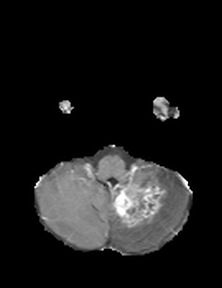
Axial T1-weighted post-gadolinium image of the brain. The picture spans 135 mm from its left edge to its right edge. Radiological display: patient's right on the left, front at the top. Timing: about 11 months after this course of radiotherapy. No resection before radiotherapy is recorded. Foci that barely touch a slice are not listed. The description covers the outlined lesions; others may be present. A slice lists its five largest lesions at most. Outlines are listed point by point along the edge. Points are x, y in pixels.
An enhancing mass, 34 × 31 mm, lies in the left cerebellar hemisphere. In the picture: outline (138, 171) (143, 173) (140, 181) (145, 186) (158, 184) (167, 193) (152, 223) (130, 227) (117, 214) (114, 202) (131, 175).